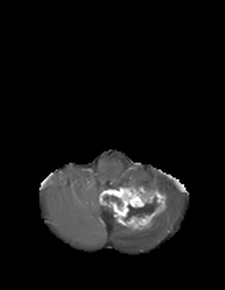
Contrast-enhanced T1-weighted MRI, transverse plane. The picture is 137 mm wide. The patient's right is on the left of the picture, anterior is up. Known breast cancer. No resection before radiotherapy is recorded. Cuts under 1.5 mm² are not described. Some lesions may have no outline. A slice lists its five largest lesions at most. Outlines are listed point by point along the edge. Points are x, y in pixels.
In the left cerebellar hemisphere there is a metastasis, 41 × 31 mm. A necrotic, non-enhancing core lies within it. Location in the picture: outline 132,181 146,187 156,183 168,196 166,210 149,229 138,232 129,232 117,224 113,213 100,203 104,189 115,189.